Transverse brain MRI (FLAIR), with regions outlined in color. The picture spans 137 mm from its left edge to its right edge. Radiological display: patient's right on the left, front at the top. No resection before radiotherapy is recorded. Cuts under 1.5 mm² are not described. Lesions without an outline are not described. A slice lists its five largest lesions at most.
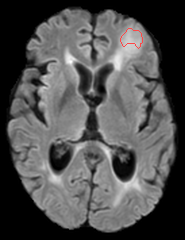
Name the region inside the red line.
Edema, covering 1.4 cm² of this slice.